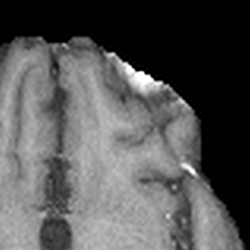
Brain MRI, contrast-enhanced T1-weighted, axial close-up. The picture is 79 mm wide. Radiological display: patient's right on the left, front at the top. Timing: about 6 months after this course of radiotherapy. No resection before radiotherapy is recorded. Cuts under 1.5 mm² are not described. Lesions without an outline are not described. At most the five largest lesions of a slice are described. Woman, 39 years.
Findings: An enhancing metastasis, 7 × 4 mm, lies at the surface of the left frontal lobe.
Impression: Enhancing lesion at the surface of the left frontal lobe.